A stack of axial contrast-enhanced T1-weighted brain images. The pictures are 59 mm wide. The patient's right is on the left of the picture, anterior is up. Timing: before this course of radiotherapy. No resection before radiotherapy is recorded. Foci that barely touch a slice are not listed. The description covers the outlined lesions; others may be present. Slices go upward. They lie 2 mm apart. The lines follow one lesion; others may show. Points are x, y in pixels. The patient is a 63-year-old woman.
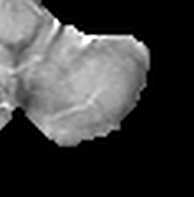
Slice 1: the lesion has no outline here.
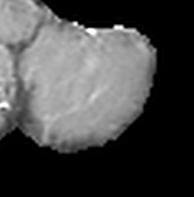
Slice 2: 6 × 5 mm, faint, (92, 63).
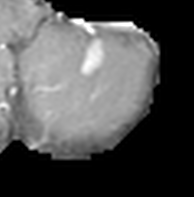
Slice 3: 12 × 7 mm, (93, 56).
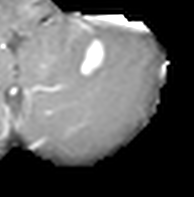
Slice 4: 12 × 7 mm, (94, 56).
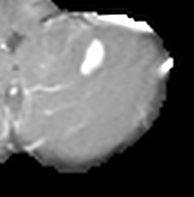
Slice 5: 12 × 7 mm, (93, 59).
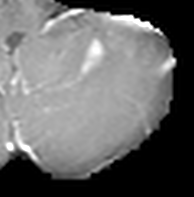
Slice 6: 12 × 6 mm, (95, 48).
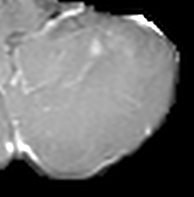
Slice 7: 8 × 5 mm, faint, (93, 47).
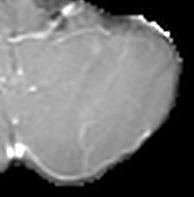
Slice 8: 3 mm, faint, (95, 47).
Findings: The images show an enhancing nodule in the left cerebellar hemisphere. It measures 12 × 7 mm in the axial plane and 13 mm in total height, with a volume of 0.55 mL.